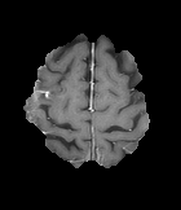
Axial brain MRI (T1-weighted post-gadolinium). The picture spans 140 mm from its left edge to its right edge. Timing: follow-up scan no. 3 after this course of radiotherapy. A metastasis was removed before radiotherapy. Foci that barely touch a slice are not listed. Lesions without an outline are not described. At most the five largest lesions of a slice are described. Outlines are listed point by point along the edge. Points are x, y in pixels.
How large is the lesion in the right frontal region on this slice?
About 8 × 5 mm.
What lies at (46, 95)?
In the right frontal region there is enhancing tissue at the operated site, 8 × 5 mm.